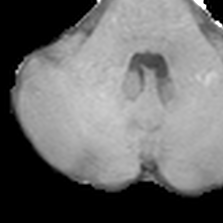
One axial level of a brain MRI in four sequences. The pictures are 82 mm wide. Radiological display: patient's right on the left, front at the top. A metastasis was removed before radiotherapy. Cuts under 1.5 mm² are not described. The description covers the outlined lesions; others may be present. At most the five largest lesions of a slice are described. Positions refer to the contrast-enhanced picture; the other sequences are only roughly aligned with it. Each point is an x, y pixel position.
Unenhanced T1-weighted image.
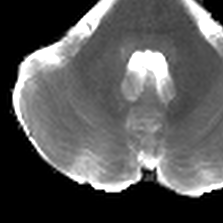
T2-weighted image.
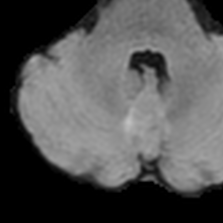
FLAIR image.
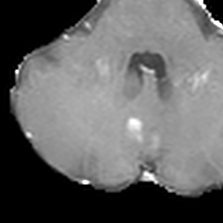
T1-weighted post-gadolinium image.
There is an enhancing nodule in the right medial cerebellum, measuring 10 × 8 mm. Bright T2/FLAIR signal (edema or treatment change) of 7 × 2 mm is outlined beside it. Location in the picture: (134, 125).